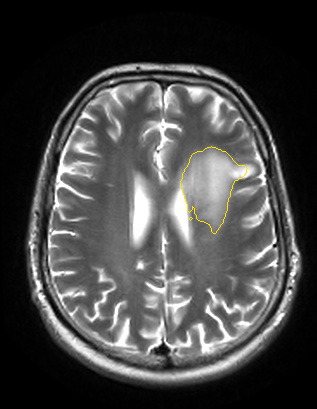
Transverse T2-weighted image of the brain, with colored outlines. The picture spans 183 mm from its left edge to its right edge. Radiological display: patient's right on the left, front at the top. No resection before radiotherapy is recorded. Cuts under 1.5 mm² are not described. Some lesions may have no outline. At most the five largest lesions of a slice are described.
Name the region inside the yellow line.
T2-bright signal (edema or treatment change), covering 10.8 cm² of this slice.